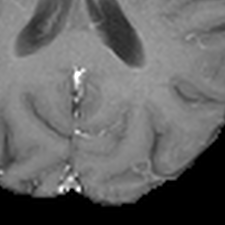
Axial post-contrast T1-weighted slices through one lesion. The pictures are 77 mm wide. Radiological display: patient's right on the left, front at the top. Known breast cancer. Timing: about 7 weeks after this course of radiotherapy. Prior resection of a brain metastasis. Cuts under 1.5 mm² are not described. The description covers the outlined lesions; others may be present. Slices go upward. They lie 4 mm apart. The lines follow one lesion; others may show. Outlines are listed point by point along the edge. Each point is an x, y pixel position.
Slice 1: the lesion has no outline here.
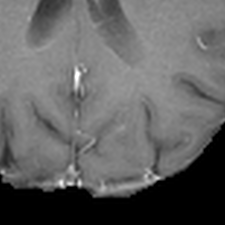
Slice 2: 13 × 9 mm, faint, outline 115,124 122,124 125,127 124,133 116,140 121,145 122,152 120,154 100,154 98,151 107,129.
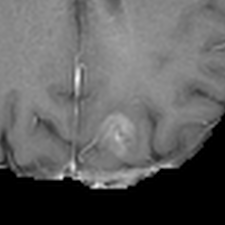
Slice 3: 20 × 16 mm, faint, outline 111,113 124,113 136,125 142,120 150,124 151,147 145,159 130,163 104,147 98,126.
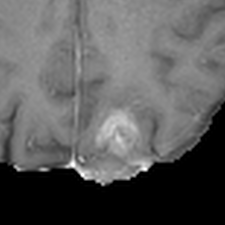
Slice 4: 22 × 20 mm, outline 117,107 131,108 140,124 145,120 151,123 145,165 117,157 107,148 99,148 92,137 98,123.
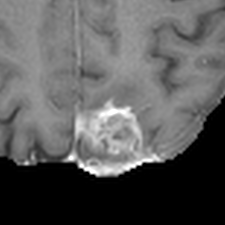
Slice 5: 25 × 19 mm, outline 103,100 139,115 143,153 136,160 106,155 77,138 78,115.
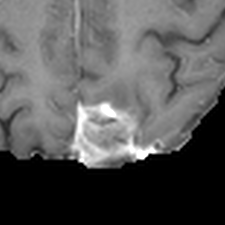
Slice 6: 27 × 24 mm, with a non-enhancing core, outline 104,101 127,110 136,119 137,128 142,132 142,147 126,157 101,160 86,166 81,162 80,153 73,148 75,105.
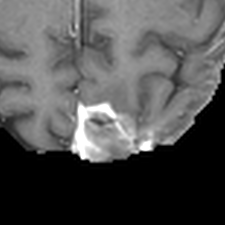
Slice 7: 28 × 24 mm, with a non-enhancing core, outline 81,97 89,102 111,101 139,127 148,128 142,147 125,160 108,163 92,163 78,156 69,144 75,138 73,104.
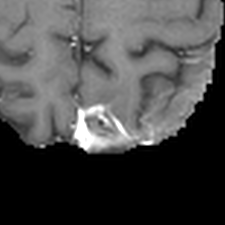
Slice 8: 20 × 17 mm, with a non-enhancing core, outline 94,104 106,104 121,119 128,134 121,145 84,150 78,144 75,138 78,109 86,110.
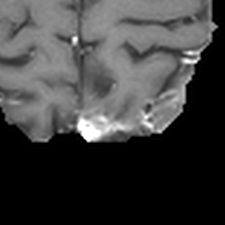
Slice 9: 18 × 12 mm, outline 88,107 106,113 121,124 130,125 130,130 118,131 109,139 86,141 78,130 78,117.
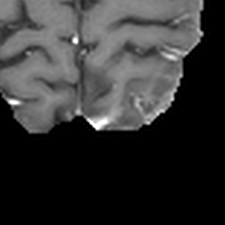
Slice 10: 7 × 5 mm, outline 103,113 110,117 110,123 105,128 95,129 89,119.
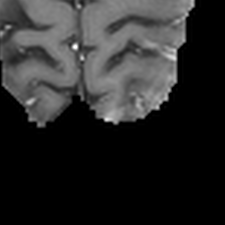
Slice 11: the lesion has no outline here.
{"lesion": "enhancing tissue at the site of surgery in the left parieto-occipital region", "size": "28 × 24 mm axial, 35 mm high, 7.8 mL"}